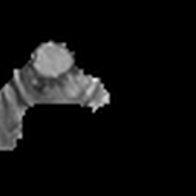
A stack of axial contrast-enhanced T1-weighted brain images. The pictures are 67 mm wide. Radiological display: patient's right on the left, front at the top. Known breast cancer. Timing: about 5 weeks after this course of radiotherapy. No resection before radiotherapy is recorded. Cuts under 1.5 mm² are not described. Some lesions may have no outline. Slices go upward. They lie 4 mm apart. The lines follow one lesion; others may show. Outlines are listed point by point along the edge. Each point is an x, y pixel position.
Slice 1: 18 × 13 mm, outline (79, 69) (103, 83) (109, 93) (106, 104) (93, 109) (77, 101) (58, 98) (57, 94) (67, 83) (67, 78).
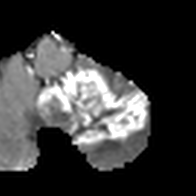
Slice 2: 38 × 27 mm, outline (82, 69) (96, 70) (118, 95) (142, 90) (148, 97) (145, 126) (114, 142) (74, 145) (70, 131) (46, 121) (37, 109) (40, 90).
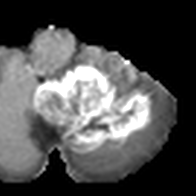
Slice 3: 41 × 30 mm, outline (79, 65) (106, 75) (118, 99) (132, 91) (150, 98) (150, 121) (123, 145) (74, 152) (33, 106) (40, 84).
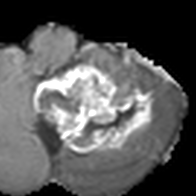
Slice 4: 43 × 31 mm, with a necrotic core, outline (85, 64) (115, 78) (115, 106) (137, 87) (153, 95) (153, 121) (119, 151) (77, 154) (34, 109) (31, 96) (40, 81).
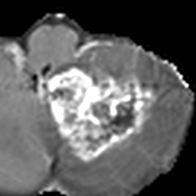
Slice 5: 41 × 32 mm, outline (70, 66) (122, 82) (136, 75) (157, 96) (142, 132) (92, 162) (81, 162) (63, 141) (51, 106) (37, 94) (41, 76).
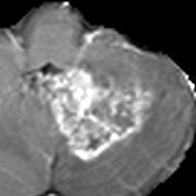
Slice 6: 42 × 32 mm, outline (83, 66) (94, 74) (97, 86) (105, 86) (112, 79) (139, 84) (155, 95) (142, 129) (96, 161) (83, 161) (66, 147) (51, 109) (37, 97) (34, 79) (37, 73) (53, 77) (64, 69).
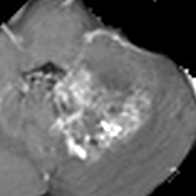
Slice 7: 37 × 36 mm, outline (80, 55) (106, 89) (139, 87) (153, 99) (145, 124) (95, 162) (71, 157) (52, 133) (54, 109) (46, 97).
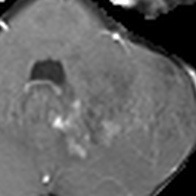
Slice 8: 24 × 23 mm, faint, outline (80, 87) (95, 96) (105, 117) (119, 127) (101, 150) (84, 157) (75, 156) (51, 128) (58, 116) (71, 111).
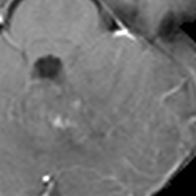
Slice 9: 7 × 4 mm, outline (55, 116) (60, 116) (64, 120) (70, 120) (72, 126) (68, 130) (61, 130) (53, 122).
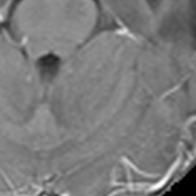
Slice 10: the lesion has no outline here.
- There is an enhancing lesion in the left cerebellar hemisphere.
- Overall size: 43 × 31 mm axially, 34 mm craniocaudally; volume 20 mL.
- About 7% of the lesion is necrotic.